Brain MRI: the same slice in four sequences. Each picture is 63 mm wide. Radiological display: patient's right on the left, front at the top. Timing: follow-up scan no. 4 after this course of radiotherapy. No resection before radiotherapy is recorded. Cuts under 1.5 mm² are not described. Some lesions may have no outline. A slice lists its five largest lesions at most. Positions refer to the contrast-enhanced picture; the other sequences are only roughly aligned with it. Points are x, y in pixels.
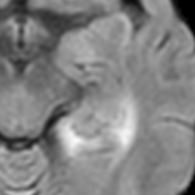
FLAIR image.
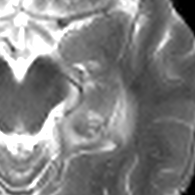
T2-weighted image.
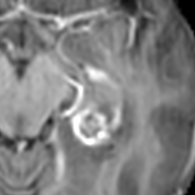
Contrast-enhanced T1-weighted image.
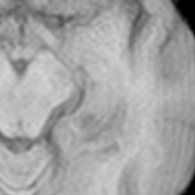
Unenhanced T1-weighted image.
- A metastasis, 22 × 18 mm, lies in the left cerebral hemisphere. It is partly non-enhancing, probably from necrosis. Bright T2/FLAIR signal (edema or treatment change) of 21 × 9 mm is outlined beside it. Location in the picture: (97, 121).